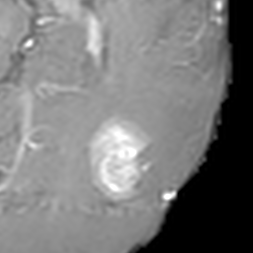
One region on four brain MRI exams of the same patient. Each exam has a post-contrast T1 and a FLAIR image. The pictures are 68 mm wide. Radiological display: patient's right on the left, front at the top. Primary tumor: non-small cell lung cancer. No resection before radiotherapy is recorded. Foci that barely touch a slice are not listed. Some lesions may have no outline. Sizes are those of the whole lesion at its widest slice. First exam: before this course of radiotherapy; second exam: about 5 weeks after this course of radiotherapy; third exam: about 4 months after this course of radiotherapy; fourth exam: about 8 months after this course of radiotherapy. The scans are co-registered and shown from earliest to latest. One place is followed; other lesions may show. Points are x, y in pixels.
First exam: 25 × 17 mm, 4.6 mL, (117, 169).
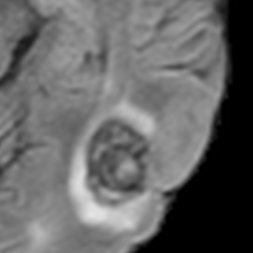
First exam, FLAIR: edema 34 × 25 mm at this level, 4.7 mL in all.
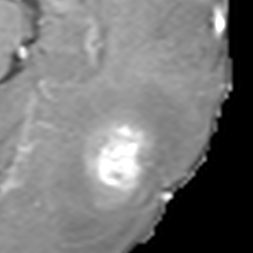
Second exam: 28 × 21 mm, 6.4 mL, (112, 165).
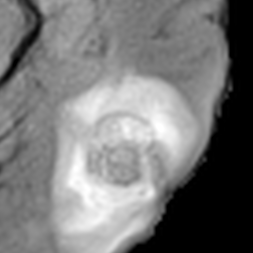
Second exam, FLAIR: edema 55 × 38 mm at this level, 23 mL in all.
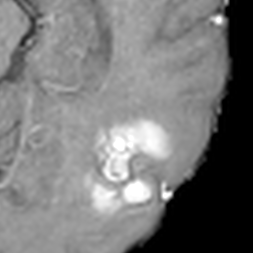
Third exam: 17 × 13 mm, 0.78 mL, (121, 161).
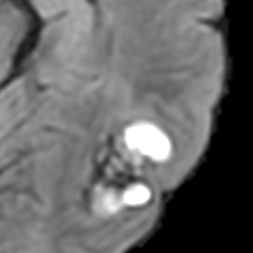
Third exam, FLAIR image.
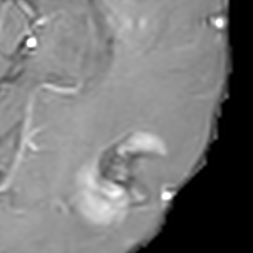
Fourth exam: 24 × 7 mm, 1.1 mL, faint, (78, 188).
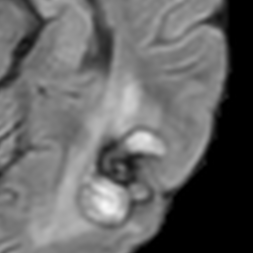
Fourth exam, FLAIR: edema 51 × 15 mm at this level, 12 mL in all.
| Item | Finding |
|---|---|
| Lesion | metastasis in the left cerebral hemisphere |
| Second exam | measures 28 mm against 25 mm before (volume 4.6 to 6.4 mL) |
| Third exam | has shrunk from 28 to 17 mm |
| Fourth exam | is larger: 24 mm, previously 17 mm (volume 0.78 to 1.1 mL) |
| Edema | increased, 4.7 to 12 mL |